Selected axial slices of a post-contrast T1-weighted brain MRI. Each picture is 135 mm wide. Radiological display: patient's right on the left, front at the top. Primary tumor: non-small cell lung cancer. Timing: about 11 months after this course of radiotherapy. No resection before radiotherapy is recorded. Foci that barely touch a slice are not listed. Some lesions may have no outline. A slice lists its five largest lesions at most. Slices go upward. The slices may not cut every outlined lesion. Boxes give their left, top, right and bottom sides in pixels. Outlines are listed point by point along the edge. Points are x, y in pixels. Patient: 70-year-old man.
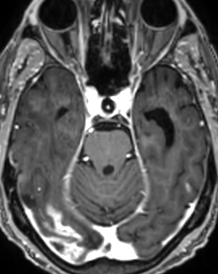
Slice 1: Metastasis in the right cerebral hemisphere, 39 × 20 mm, outline (49, 204) (61, 211) (63, 215) (63, 223) (65, 225) (70, 225) (83, 236) (84, 240) (80, 244) (86, 247) (87, 253) (80, 259) (72, 259) (63, 254) (59, 254) (48, 241) (47, 237) (53, 233) (44, 228) (43, 223) (49, 222) (52, 226) (53, 224) (50, 217) (46, 213) (46, 207); enhancing nodule in the left temporal lobe, 9 × 5 mm, outline (184, 182) (188, 182) (193, 187) (193, 193) (187, 193) (185, 191) (183, 187).
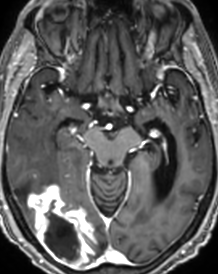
Slice 2: Enhancing metastasis in the right cerebral hemisphere, 58 × 35 mm, outline (48, 185) (60, 187) (66, 209) (83, 207) (95, 228) (97, 252) (85, 269) (71, 269) (57, 262) (35, 236) (27, 197) (40, 193).
{"metastases": "2, total 52 mL", "largest by volume": "58 × 35 mm in the right cerebral hemisphere"}